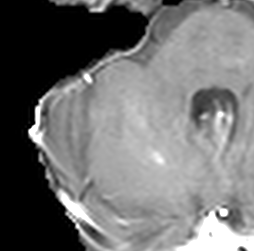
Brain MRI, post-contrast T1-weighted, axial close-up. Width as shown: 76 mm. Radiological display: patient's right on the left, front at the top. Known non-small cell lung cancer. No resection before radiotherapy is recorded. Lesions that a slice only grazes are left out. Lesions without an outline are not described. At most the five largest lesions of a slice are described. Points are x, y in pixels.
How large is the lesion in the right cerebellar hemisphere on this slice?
About 5 × 4 mm.
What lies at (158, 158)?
In the right cerebellar hemisphere there is a metastasis, 5 × 4 mm.
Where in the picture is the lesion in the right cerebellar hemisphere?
(158, 158).